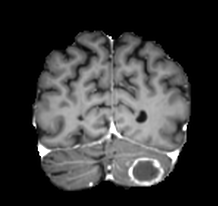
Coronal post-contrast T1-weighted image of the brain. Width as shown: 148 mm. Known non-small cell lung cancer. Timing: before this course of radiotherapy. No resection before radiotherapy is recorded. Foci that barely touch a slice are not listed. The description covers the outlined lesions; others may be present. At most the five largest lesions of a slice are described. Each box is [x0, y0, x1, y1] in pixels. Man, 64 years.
- A ring-enhancing metastasis in the left cerebellar hemisphere measures 25 × 20 mm. It enhances as a rim around a necrotic center. Location in the picture: box [128, 157, 165, 185].